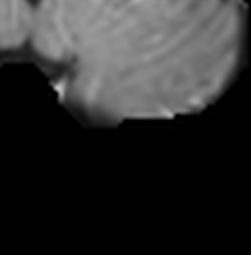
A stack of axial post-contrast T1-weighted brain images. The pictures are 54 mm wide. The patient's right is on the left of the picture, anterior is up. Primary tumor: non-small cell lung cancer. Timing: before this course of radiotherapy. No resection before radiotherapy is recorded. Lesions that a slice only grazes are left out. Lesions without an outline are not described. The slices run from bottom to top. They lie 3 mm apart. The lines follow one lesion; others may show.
Slice 1: the lesion has no outline here.
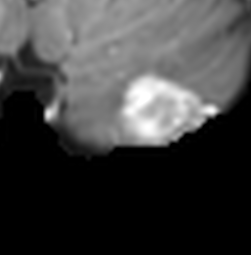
Slice 2: 18 × 15 mm.
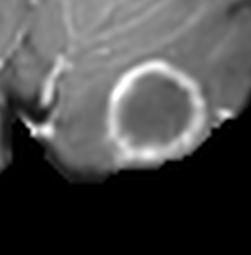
Slice 3: 24 × 22 mm, with a necrotic core.
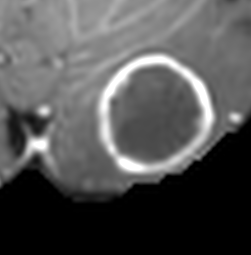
Slice 4: 28 × 26 mm, with a necrotic core.
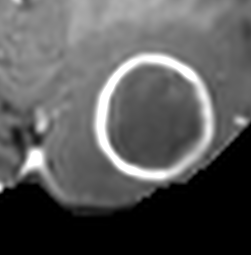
Slice 5: 29 × 27 mm, with a necrotic core.
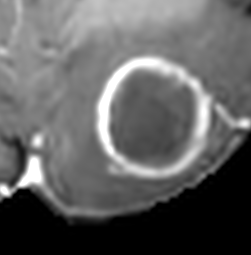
Slice 6: 28 × 27 mm, with a necrotic core.
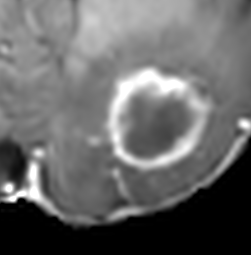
Slice 7: 24 × 23 mm, with a necrotic core.
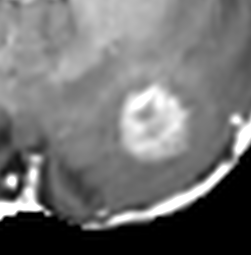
Slice 8: 18 × 16 mm.
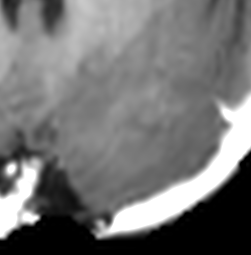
Slice 9: the lesion has no outline here.
There is a ring-enhancing lesion in the left cerebellar hemisphere. It measures 29 × 27 mm in the axial plane and 23 mm in total height, with a volume of 8.4 mL. About 45% of the lesion is necrotic.